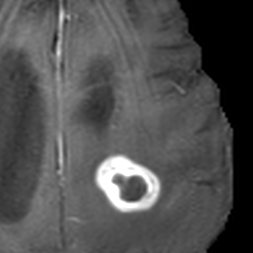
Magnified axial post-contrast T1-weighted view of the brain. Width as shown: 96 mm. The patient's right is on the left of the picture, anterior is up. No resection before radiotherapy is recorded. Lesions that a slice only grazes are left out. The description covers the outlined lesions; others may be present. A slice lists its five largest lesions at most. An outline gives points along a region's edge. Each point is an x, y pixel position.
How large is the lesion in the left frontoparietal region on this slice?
About 28 × 22 mm.
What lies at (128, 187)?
An enhancing lesion in the left frontoparietal region measures 28 × 22 mm.